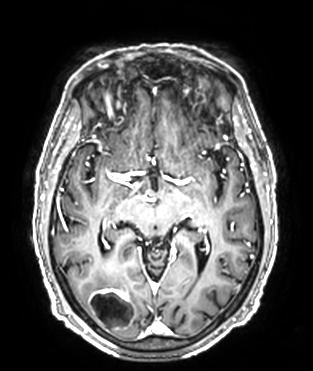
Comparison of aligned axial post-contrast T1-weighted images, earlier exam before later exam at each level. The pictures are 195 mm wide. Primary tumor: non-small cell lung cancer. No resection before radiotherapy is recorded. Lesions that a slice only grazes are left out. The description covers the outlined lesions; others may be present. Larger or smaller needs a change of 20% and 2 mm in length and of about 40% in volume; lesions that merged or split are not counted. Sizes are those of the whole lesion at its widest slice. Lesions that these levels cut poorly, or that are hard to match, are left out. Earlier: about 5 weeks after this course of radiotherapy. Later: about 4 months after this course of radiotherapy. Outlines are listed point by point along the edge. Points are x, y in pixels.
Level 1, earlier: lesion in the right cerebral hemisphere, 32 mm, outline 103,287 129,291 136,317 127,329 109,331 91,314 88,296.
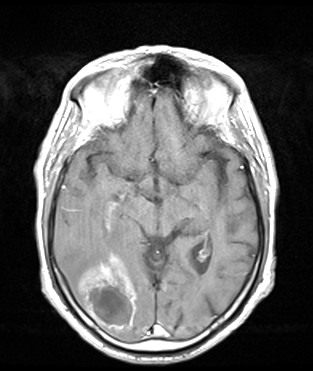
Level 1, later: the lesion in the right cerebral hemisphere is larger: 52 mm, previously 32 mm (volume 11 to 36 mL), outline 110,251 123,259 138,294 133,329 123,333 101,327 85,311 78,291 82,275 105,261.
Among the lesions described: one larger.